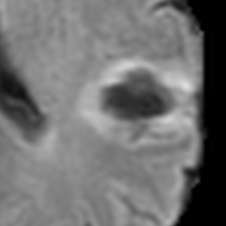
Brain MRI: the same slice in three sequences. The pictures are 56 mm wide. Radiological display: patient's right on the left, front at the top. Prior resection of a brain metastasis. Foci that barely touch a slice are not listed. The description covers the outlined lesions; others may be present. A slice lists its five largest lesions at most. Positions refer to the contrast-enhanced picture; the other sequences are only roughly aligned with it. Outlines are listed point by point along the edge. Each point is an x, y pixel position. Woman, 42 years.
T2 FLAIR image.
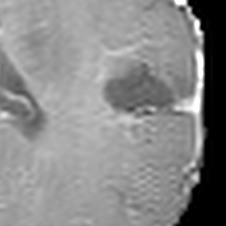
Post-contrast T1-weighted image.
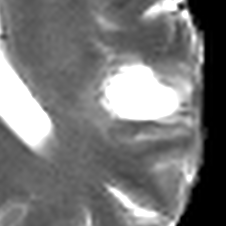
T2-weighted image.
There is outlined tissue at the operated site in the left parietal lobe, measuring 22 × 18 mm. Its enhancement is faint at this level. T2/FLAIR-bright signal around it, in keeping with edema, spans 28 × 21 mm. In the picture: outline (133, 67) (146, 67) (180, 90) (174, 112) (150, 120) (151, 130) (143, 140) (120, 135) (114, 122) (101, 119) (95, 109) (96, 91) (105, 83) (117, 82).